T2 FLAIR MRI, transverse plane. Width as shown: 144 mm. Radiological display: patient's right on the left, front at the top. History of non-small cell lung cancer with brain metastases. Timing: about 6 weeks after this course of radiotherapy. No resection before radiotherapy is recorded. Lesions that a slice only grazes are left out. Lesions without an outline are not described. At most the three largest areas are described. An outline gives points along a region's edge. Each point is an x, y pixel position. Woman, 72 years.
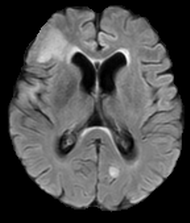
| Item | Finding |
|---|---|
| Edema 1 | 30 × 21 mm in the right frontal lobe; outline 61,32 65,37 65,39 70,44 73,45 73,48 70,51 67,57 67,59 64,60 62,58 56,55 49,61 45,63 38,63 37,62 38,60 44,60 50,57 59,49 60,47 60,43 62,41 62,36 |